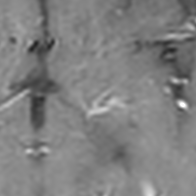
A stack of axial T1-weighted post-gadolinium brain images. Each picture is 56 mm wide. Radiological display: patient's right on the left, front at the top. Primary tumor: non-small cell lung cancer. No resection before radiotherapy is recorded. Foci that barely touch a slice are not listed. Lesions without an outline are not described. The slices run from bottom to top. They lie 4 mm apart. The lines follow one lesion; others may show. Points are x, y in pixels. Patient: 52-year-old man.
Slice 1: the lesion has no outline here.
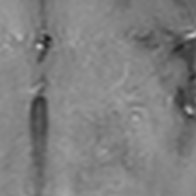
Slice 2: 7 × 6 mm, faint, (109, 150).
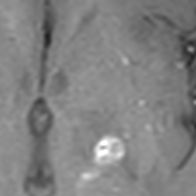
Slice 3: 10 × 9 mm, (110, 150).
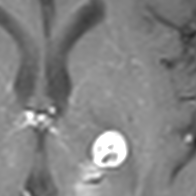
Slice 4: 13 × 11 mm, (110, 148).
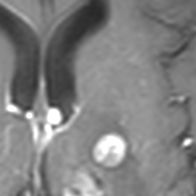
Slice 5: 10 × 9 mm, (110, 151).
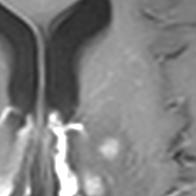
Slice 6: 6 × 5 mm, (111, 146).
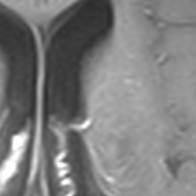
Slice 7: the lesion has no outline here.
- The images show an enhancing metastasis in the left deep gray matter.
- Overall size: 13 × 11 mm axially, 20 mm craniocaudally; volume 1.2 mL.